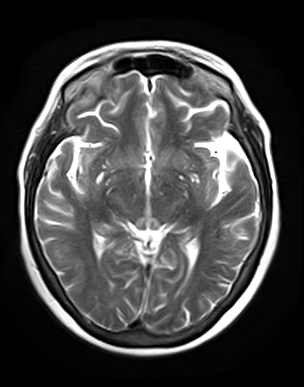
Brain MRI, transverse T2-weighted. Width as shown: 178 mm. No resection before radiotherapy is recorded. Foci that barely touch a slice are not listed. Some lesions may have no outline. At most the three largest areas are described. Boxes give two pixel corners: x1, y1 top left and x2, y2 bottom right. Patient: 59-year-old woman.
Findings: Edema of 10 × 8 mm is seen at this level, with no outlined lesion in it. Extent of the bright signal: box x1=82 y1=148 x2=96 y2=163.